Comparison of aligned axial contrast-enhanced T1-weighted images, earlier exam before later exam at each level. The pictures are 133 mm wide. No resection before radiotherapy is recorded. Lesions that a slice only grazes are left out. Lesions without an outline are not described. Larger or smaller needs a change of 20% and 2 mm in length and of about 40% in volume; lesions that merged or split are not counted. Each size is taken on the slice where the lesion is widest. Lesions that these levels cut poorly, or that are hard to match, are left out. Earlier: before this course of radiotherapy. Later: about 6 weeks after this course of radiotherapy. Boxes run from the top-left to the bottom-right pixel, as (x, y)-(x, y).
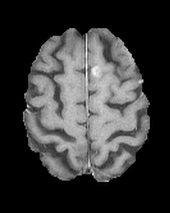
Level 1, earlier: lesion in the left frontal lobe, 11 mm, box (91, 65)-(101, 77).
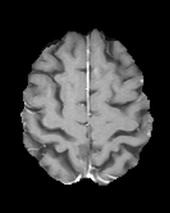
Level 1, later: the lesion in the left frontal lobe is smaller: 9 mm, previously 11 mm (volume 0.66 to 0.28 mL), box (95, 67)-(101, 77).
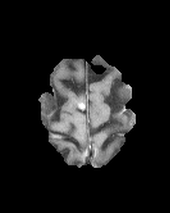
Level 2, earlier: lesion at the surface of the paramedian frontal region, 9 mm, box (78, 103)-(86, 111).
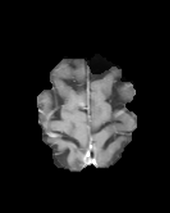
Level 2, later: the lesion at the surface of the paramedian frontal region is smaller: 6 mm, previously 9 mm (volume 0.23 to 0.14 mL), box (79, 100)-(86, 106).
Outlined metastases on the whole exam: two earlier, two now. Their total volume went from 0.89 to 0.42 mL. Among the lesions described: two smaller.